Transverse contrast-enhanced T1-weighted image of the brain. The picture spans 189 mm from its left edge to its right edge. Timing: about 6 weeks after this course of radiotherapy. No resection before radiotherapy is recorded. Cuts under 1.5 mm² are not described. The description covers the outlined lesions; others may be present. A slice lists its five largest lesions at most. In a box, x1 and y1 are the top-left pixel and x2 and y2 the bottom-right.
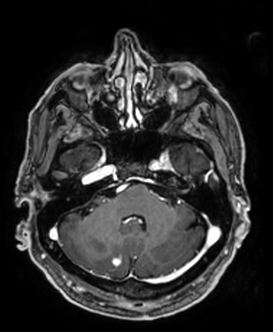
There is an enhancing lesion in the right cerebellar hemisphere, measuring 10 × 9 mm. Location in the picture: box x1=110 y1=254 x2=123 y2=268.